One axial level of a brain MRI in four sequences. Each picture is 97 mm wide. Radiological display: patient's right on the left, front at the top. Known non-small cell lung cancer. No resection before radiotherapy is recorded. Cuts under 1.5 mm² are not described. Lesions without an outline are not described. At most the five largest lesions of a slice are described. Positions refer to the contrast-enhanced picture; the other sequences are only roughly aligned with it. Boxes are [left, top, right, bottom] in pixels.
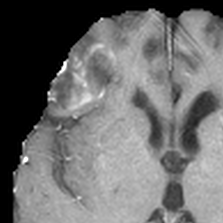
Contrast-enhanced T1-weighted image.
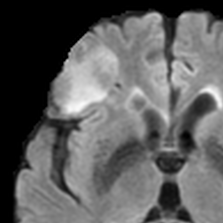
T2 FLAIR image.
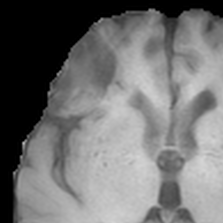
Pre-contrast T1-weighted image.
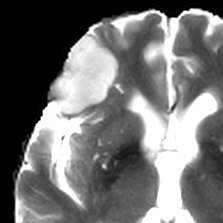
T2-weighted image.
- In the right frontal lobe there is a faint lesion, 40 × 23 mm. Bright T2/FLAIR signal (edema or treatment change) of 30 × 8 mm is outlined beside it. In the picture: box [47, 41, 114, 117].